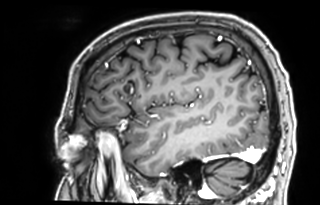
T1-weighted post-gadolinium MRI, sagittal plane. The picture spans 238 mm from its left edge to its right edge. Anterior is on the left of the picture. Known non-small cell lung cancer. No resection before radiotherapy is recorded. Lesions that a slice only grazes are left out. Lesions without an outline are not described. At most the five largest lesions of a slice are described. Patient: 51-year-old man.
Findings: In the left frontal lobe there is a metastasis, 7 × 4 mm.
Impression: Metastasis in the left frontal lobe.